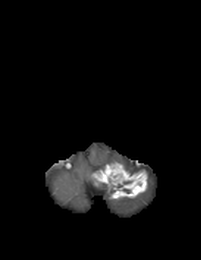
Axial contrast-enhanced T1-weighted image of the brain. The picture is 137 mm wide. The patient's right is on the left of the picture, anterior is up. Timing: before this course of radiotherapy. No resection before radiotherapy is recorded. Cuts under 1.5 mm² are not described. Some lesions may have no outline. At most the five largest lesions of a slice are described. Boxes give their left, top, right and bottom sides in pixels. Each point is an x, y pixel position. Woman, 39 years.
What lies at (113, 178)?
An enhancing mass, 40 × 26 mm, lies in the left cerebellar hemisphere. It is partly non-enhancing, probably from necrosis.
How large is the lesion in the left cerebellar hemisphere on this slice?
About 40 × 26 mm.
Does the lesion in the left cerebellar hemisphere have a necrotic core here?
Yes, a necrotic core is outlined in it.